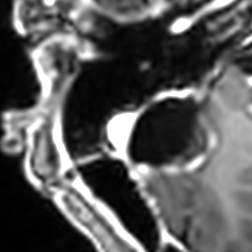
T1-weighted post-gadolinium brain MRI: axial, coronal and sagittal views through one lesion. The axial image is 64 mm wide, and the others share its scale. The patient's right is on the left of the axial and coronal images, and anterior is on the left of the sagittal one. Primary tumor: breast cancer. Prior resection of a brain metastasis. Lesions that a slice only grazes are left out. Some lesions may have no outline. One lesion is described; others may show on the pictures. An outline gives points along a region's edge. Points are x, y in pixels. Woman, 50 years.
Axial: 21 mm long and up to 3 mm thick, outline 213,132 219,136 218,147 202,167 170,176 153,176 144,170 145,165 160,167 166,163 184,163 192,159 210,145.
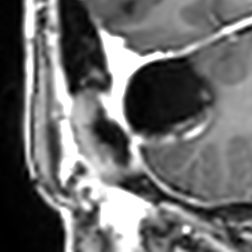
Coronal: 17 mm long and up to 3 mm thick, outline 201,120 206,121 210,128 193,140 184,140 177,144 146,143 162,140 166,132 185,131.
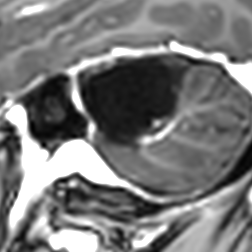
Sagittal: 11 mm long and up to 3 mm thick, outline 171,122 175,123 174,128 162,140 144,148 137,144 138,136 153,135.
There is enhancing tissue at the operated site over the right cerebellar hemisphere. It extends over 21 mm in the axial plane and 11 mm in height; volume 0.32 mL.